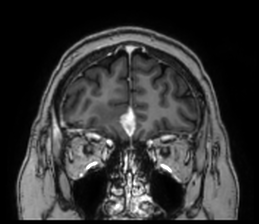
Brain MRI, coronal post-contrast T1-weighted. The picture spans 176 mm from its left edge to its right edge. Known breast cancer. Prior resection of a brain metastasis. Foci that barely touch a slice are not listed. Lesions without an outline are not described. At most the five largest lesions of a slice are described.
- An enhancing metastasis in the paramedian frontal region measures 22 × 14 mm. A small part of it does not enhance.